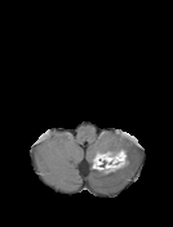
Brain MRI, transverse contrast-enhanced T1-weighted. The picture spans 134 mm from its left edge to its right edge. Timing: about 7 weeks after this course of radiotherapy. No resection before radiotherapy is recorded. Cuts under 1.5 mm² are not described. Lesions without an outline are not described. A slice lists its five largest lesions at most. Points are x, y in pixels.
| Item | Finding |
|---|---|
| Lesion 1 | metastasis in the left cerebellar hemisphere, 30 × 21 mm, small non-enhancing parts; (105, 164) |